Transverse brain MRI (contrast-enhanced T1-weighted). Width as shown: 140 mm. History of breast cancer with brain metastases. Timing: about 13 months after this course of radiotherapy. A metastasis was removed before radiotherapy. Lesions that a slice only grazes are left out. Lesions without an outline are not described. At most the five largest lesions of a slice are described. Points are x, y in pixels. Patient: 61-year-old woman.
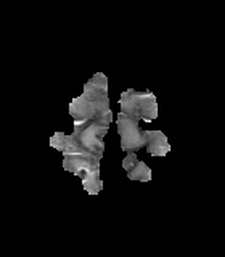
In the right frontoparietal region there is a lesion, 12 × 11 mm. Position: (84, 171).